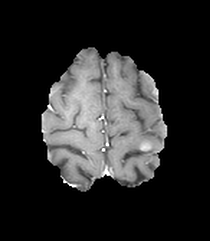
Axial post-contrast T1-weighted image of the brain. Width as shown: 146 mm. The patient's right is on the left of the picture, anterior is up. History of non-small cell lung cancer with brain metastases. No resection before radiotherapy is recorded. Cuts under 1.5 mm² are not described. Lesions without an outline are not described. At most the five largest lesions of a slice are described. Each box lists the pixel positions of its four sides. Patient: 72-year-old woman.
There is an enhancing metastasis in the left frontoparietal region, measuring 10 × 8 mm. Position: box left=140, top=141, right=151, bottom=151.